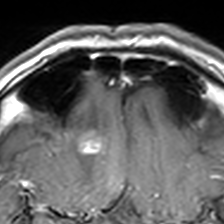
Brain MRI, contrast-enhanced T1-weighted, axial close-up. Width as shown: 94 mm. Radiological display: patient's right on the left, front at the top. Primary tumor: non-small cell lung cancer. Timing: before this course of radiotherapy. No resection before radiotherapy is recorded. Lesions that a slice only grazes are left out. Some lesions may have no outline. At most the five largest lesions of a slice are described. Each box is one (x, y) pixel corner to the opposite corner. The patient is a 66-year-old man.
{"lesion 1": "metastatic lesion in the right frontal lobe, 13 × 12 mm; box (78, 130) to (107, 154)"}